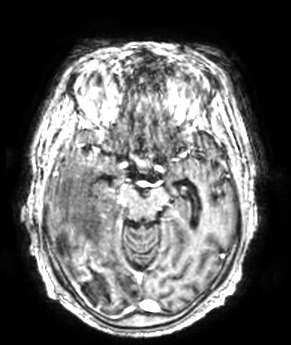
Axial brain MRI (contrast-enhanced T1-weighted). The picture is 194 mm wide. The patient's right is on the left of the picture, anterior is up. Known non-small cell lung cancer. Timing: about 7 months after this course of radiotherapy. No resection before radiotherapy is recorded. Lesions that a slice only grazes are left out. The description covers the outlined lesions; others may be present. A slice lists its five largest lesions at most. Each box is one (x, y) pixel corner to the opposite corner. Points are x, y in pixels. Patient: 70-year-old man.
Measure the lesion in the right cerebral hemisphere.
About 49 × 27 mm.
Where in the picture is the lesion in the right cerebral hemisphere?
Box (72, 241) to (121, 310).
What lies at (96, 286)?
A ring-enhancing lesion, 49 × 27 mm, lies in the right cerebral hemisphere. A rim of enhancement surrounds a non-enhancing core.